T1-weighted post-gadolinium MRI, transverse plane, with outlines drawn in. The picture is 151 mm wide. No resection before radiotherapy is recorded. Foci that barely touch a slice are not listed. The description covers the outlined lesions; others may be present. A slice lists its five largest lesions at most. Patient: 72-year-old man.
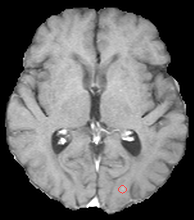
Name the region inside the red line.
A poorly enhancing lesion, 6 × 5 mm, lies in the left parieto-occipital region.